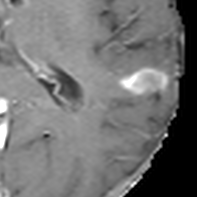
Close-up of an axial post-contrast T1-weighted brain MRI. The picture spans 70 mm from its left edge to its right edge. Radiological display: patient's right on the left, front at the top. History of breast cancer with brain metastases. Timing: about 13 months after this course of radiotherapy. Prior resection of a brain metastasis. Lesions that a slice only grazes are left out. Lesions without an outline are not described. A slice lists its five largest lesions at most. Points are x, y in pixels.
- Enhancing tissue at the site of surgery, 21 × 12 mm, lies in the left temporoparietal region. Location in the picture: (143, 81).